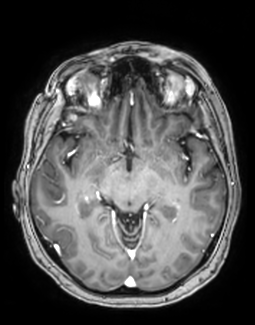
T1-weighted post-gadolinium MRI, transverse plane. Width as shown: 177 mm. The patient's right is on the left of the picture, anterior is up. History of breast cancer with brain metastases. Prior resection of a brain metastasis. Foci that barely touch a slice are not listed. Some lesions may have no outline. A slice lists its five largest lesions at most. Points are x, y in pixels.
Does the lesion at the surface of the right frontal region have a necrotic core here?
No necrotic core is outlined in it.
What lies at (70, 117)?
There is an enhancing nodule at the surface of the right frontal region, measuring 9 × 8 mm.